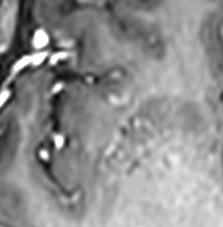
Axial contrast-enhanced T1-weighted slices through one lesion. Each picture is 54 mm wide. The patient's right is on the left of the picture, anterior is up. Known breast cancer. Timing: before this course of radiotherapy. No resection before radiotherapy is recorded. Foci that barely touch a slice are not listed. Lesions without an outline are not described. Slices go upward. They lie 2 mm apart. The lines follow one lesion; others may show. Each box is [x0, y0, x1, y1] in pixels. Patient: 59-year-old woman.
Slice 1: the lesion has no outline here.
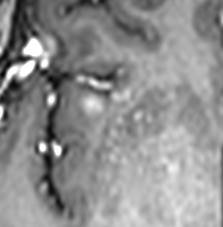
Slice 2: 8 × 7 mm, box [76, 89, 106, 121].
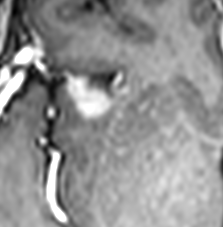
Slice 3: 14 × 10 mm, box [64, 69, 112, 121].
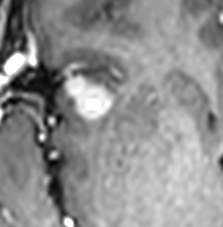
Slice 4: 16 × 10 mm, box [60, 68, 118, 121].
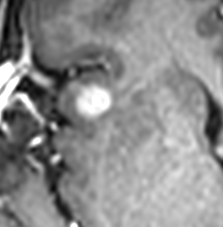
Slice 5: 13 × 10 mm, box [66, 76, 118, 121].
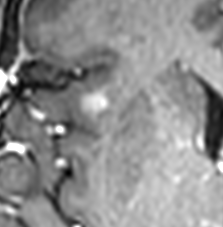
Slice 6: 8 × 8 mm, box [76, 85, 110, 118].
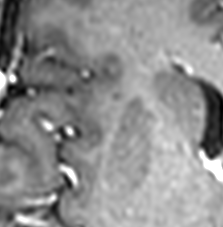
Slice 7: the lesion has no outline here.
There is an enhancing metastasis in the right fronto-insular region. Overall size: 16 × 10 mm axially, 11 mm craniocaudally; volume 0.78 mL.